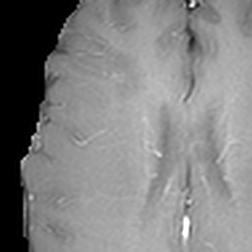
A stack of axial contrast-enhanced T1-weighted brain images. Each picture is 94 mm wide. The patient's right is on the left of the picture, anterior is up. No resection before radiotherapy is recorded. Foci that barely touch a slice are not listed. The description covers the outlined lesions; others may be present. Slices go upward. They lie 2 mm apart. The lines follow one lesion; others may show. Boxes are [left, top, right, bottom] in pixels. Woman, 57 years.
Slice 1: the lesion has no outline here.
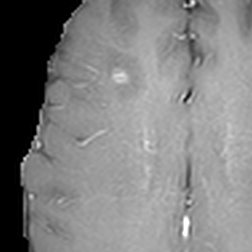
Slice 2: 8 × 6 mm, faint, box [111, 69, 130, 85].
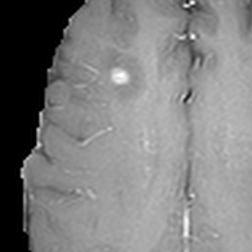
Slice 3: 8 × 7 mm, box [109, 69, 130, 85].
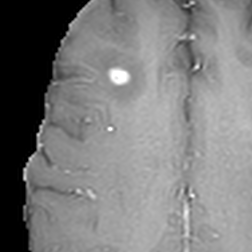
Slice 4: 10 × 8 mm, box [106, 66, 133, 88].
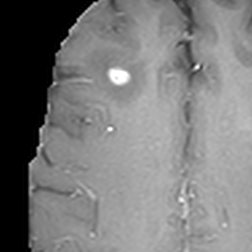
Slice 5: 10 × 8 mm, box [106, 66, 133, 87].
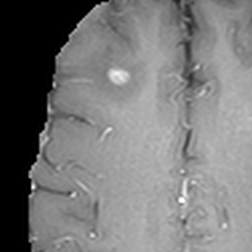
Slice 6: 10 × 7 mm, box [106, 69, 130, 85].
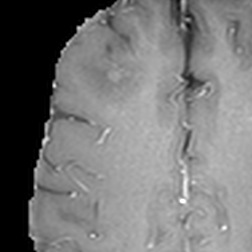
Slice 7: 6 × 6 mm, faint, box [106, 69, 122, 84].
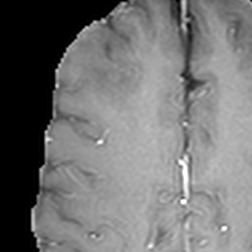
Slice 8: the lesion has no outline here.
There is a metastasis in the right frontal lobe. Overall size: 10 × 8 mm axially, 13 mm craniocaudally; volume 0.54 mL.